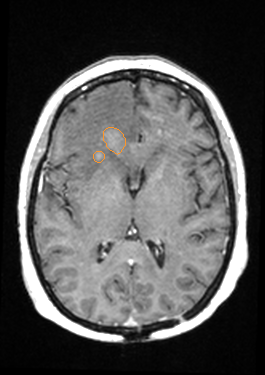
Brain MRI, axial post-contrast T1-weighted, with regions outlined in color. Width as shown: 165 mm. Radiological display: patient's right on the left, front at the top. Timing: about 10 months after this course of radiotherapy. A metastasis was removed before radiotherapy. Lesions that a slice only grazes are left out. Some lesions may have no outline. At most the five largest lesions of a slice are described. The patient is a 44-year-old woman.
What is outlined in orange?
In the right subinsular region there is a poorly enhancing lesion, 7 × 7 mm. There is a faint lesion in the right cerebral hemisphere, measuring 17 × 13 mm.